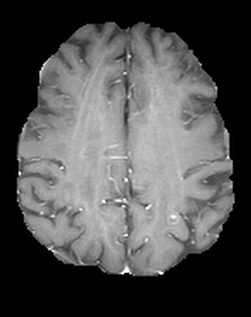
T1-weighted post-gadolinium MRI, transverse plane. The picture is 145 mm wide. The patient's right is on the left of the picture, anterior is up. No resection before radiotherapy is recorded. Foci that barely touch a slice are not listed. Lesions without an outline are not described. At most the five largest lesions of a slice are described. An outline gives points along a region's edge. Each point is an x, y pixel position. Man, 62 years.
Findings: In the left parietal lobe there is a faint lesion, 8 × 6 mm. Position: outline (169, 215) (178, 217) (179, 224) (169, 224) (167, 222) (167, 216).
Impression: Faint lesion in the left parietal lobe.